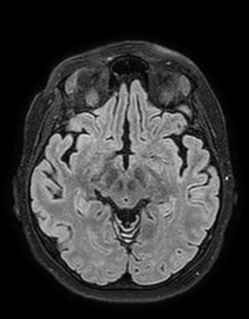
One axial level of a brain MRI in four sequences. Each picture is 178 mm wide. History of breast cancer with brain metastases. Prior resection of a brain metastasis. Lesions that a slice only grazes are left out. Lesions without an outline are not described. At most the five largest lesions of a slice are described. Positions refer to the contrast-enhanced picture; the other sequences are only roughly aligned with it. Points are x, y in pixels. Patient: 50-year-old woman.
FLAIR image.
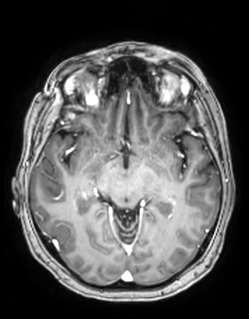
Contrast-enhanced T1-weighted image.
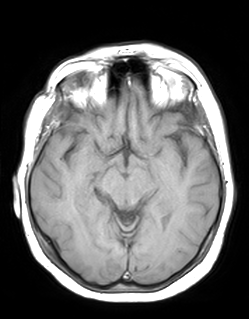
Pre-contrast T1-weighted image.
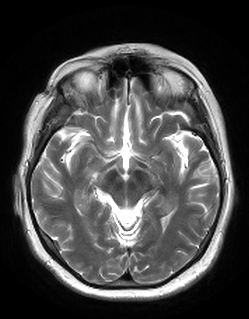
T2-weighted image.
Findings: At the surface of the right frontal region there is a metastasis, 9 × 7 mm. Location in the picture: (68, 116).
Impression: Metastasis at the surface of the right frontal region.